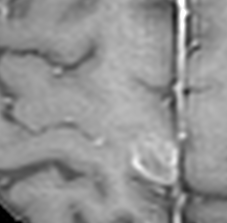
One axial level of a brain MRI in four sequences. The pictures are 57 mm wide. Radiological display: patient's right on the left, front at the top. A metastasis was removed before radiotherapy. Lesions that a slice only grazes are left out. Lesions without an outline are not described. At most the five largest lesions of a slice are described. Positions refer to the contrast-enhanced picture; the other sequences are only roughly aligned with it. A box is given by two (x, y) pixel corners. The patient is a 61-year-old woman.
T1-weighted post-gadolinium image.
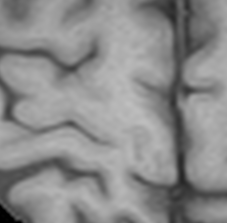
Unenhanced T1-weighted image.
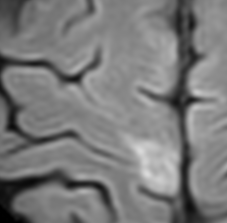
T2 FLAIR image.
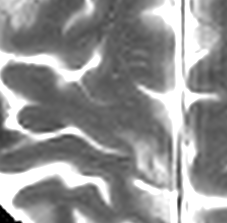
T2-weighted image.
In the right frontoparietal region there is a faint lesion, 11 × 8 mm. In the picture: box (129, 133)-(173, 161).